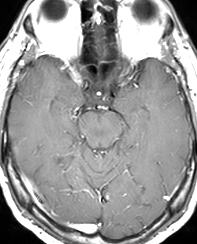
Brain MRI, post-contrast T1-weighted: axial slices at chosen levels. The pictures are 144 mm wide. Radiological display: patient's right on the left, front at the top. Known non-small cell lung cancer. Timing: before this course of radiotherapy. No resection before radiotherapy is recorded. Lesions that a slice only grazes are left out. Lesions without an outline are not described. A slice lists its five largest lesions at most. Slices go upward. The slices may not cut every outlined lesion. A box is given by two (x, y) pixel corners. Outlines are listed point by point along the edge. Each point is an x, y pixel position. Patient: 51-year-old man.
Slice 1: Lesion in the right cerebral hemisphere, 4 mm, (60, 164).
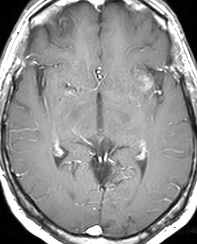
Slice 2: Enhancing metastasis in the left subinsular region, 20 × 12 mm, (138, 74).
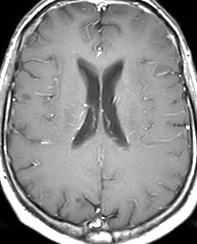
Slice 3: Faint lesion in the left frontal lobe, 11 × 3 mm, (166, 72).
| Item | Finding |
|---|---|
| Metastases | 3, total 2.6 mL |
| Largest by volume | 20 × 12 mm in the left subinsular region |